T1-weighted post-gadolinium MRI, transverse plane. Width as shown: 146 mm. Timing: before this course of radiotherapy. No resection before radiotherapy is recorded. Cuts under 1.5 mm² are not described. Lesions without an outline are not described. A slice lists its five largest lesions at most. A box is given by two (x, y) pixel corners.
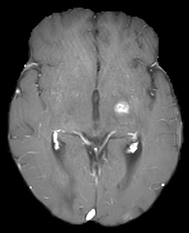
- There is a metastatic lesion in the left deep gray matter, measuring 15 × 13 mm. Position: box (114, 98)-(130, 116).